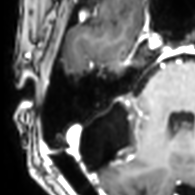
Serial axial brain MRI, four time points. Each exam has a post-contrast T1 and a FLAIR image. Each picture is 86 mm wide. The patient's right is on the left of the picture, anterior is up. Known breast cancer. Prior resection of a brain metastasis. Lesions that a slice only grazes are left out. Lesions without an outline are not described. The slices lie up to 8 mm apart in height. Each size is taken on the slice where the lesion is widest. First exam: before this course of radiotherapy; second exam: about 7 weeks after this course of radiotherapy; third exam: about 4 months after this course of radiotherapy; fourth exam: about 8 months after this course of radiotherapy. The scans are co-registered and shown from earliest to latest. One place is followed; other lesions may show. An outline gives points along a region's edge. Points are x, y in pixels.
First exam: 31 mm across, 1.1 mL in two parts, parts at outline 129,156 135,156 135,160 128,165 119,167 111,167 110,164 118,158 126,158 and outline 120,97 124,97 128,101 131,102 131,105 127,106 123,102 120,101 and outline 137,107 141,107 144,117 138,117 135,110.
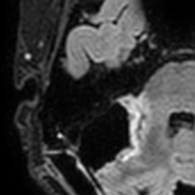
First exam, FLAIR: edema 30 × 17 mm at this level, 3.1 mL in all.
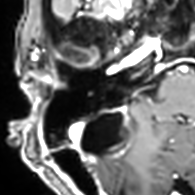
Second exam: 22 mm across, 0.63 mL in four parts, parts at outline 88,154 97,156 98,161 95,163 90,162 86,158 and outline 129,138 133,138 133,144 131,146 131,148 127,151 123,156 121,156 119,158 110,158 113,153 119,150 128,141 128,139.
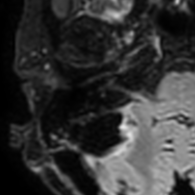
Second exam, FLAIR: edema 20 × 10 mm at this level, 1.2 mL in all.
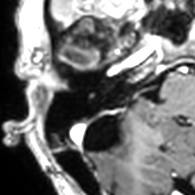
Third exam: 13 mm across, 0.10 mL in three parts, faint, parts at outline 123,124 127,125 129,128 129,132 131,134 131,141 128,147 122,153 118,153 117,150 126,140 126,130 123,127 and outline 100,151 105,151 105,153 101,154.
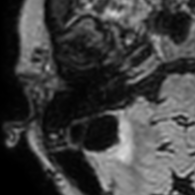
Third exam, FLAIR: edema 22 × 12 mm at this level.
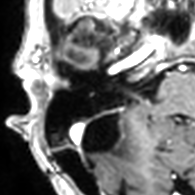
Fourth exam: 7 mm across, 0.12 mL in three parts, faint, parts at outline 122,113 126,113 129,116 131,120 130,126 125,125 122,119 and outline 93,158 96,158 99,161 99,169 95,169 92,164.
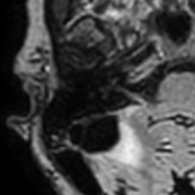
Fourth exam, FLAIR: edema 27 × 15 mm at this level, 2.0 mL in all.
Findings: Target: enhancing tissue at the site of surgery over the right cerebellar hemisphere. On the second exam, it has a volume of 0.63 mL, previously 1.1 mL. On the third exam, it has a volume of 0.10 mL, previously 0.63 mL. On the fourth exam, it has a volume of 0.12 mL, previously 0.10 mL.